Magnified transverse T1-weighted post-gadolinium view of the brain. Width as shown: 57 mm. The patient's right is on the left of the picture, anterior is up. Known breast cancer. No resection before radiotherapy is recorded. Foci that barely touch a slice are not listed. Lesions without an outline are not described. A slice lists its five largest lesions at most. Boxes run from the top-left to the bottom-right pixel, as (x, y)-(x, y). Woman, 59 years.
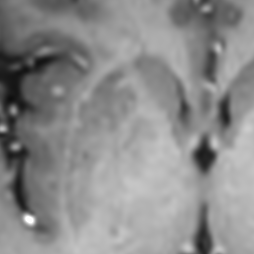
- In the right insular region there is a faint lesion, 4 mm. Location in the picture: box (51, 83)-(65, 96).